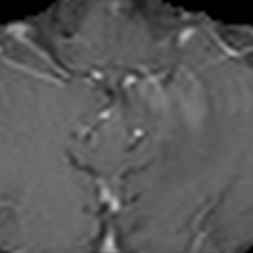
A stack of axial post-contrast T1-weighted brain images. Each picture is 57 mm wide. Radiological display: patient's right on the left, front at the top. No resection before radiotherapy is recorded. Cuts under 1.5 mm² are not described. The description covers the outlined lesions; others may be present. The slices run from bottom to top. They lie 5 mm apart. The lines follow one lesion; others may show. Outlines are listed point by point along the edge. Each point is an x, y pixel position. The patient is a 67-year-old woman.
Slice 1: the lesion has no outline here.
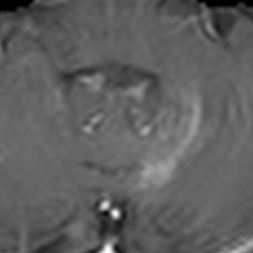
Slice 2: 13 × 6 mm, faint, outline 175,148 182,149 184,155 170,179 164,184 142,188 140,172 150,162 165,160.
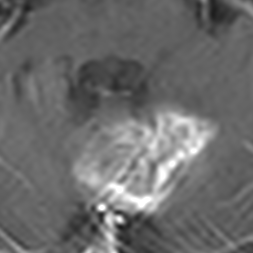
Slice 3: 36 × 24 mm, outline 159,97 223,126 176,198 151,218 87,199 67,178 68,157.
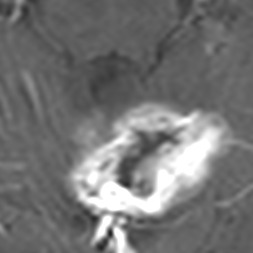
Slice 4: 40 × 26 mm, with a necrotic core, outline 146,99 210,104 233,123 238,147 197,198 156,220 77,206 68,173 82,135.
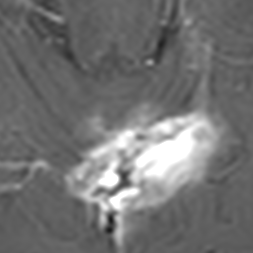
Slice 5: 38 × 24 mm, outline 134,103 162,116 204,108 224,123 225,146 211,174 174,202 142,216 93,216 73,205 64,176.
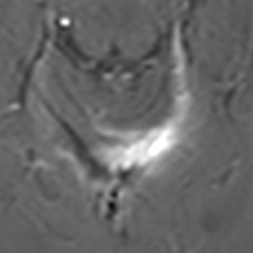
Slice 6: 21 × 12 mm, outline 164,118 183,131 184,147 156,175 144,171 111,175 96,161 96,154 110,140 131,135.
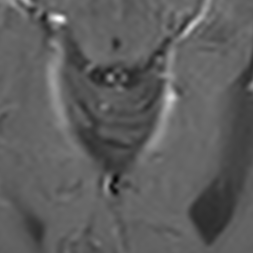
Slice 7: the lesion has no outline here.
The images show an enhancing lesion on both sides of the midline. It measures 40 × 26 mm in the axial plane and 27 mm in total height, with a volume of 11 mL. About 6% of the lesion is necrotic.